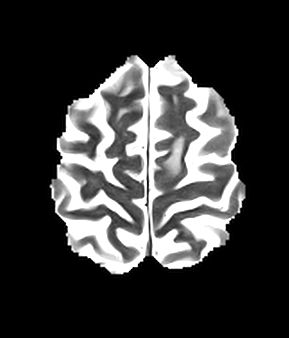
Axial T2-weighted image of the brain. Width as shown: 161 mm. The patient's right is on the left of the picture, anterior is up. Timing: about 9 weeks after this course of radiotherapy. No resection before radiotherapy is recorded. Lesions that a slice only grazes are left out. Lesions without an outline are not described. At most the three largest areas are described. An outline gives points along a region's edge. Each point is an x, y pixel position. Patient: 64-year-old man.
Edema of 22 × 12 mm is seen at this level, with no outlined lesion in it. Extent of the bright signal: outline 178,136 182,136 185,139 183,158 181,161 183,167 178,174 173,174 163,166 163,159 172,150 175,139.